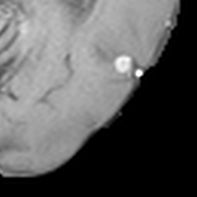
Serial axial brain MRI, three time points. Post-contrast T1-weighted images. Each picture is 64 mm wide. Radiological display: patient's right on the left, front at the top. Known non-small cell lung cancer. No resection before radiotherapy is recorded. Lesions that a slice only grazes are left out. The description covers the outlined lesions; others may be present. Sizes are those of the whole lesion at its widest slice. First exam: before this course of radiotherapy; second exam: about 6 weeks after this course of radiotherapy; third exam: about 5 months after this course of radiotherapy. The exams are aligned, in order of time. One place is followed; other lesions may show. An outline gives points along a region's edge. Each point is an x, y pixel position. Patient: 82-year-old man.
First exam: 7 × 7 mm, 0.19 mL, outline 120,53 132,56 129,74 116,72 114,60.
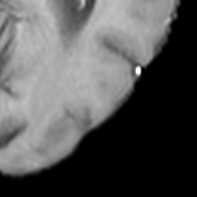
Second exam: no lesion outlined at this place.
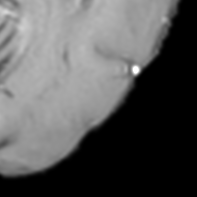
Third exam: no lesion outlined at this place.
A metastasis in the left temporo-occipital region is followed. On the second exam, it is not outlined any more (7 mm before). On the third exam, it still has no outline.